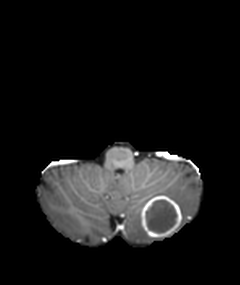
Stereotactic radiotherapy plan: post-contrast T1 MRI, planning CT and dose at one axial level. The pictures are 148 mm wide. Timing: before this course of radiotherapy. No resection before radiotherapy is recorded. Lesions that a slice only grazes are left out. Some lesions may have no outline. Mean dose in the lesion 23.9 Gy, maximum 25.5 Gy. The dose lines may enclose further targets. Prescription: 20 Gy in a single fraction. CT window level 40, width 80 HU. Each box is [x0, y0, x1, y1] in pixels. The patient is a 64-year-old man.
In the left cerebellar hemisphere there is a ring-enhancing lesion, 28 × 27 mm. A rim of enhancement surrounds a non-enhancing core. In the picture: box [140, 195, 183, 238].
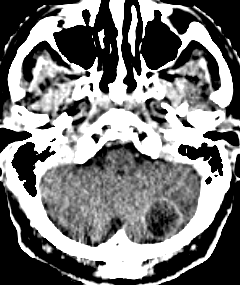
Planning CT at the same level.
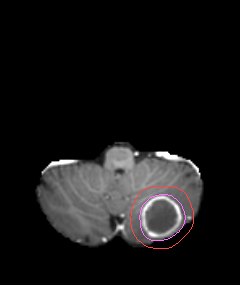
MRI with isodose lines: the magenta line is the prescription dose and the red line half of it.
The prescription line encloses all or nearly all of the lesion on this slice. The prescription dose covers 95% of the lesion's volume. The half-dose line encloses 41 × 39 mm on this slice.